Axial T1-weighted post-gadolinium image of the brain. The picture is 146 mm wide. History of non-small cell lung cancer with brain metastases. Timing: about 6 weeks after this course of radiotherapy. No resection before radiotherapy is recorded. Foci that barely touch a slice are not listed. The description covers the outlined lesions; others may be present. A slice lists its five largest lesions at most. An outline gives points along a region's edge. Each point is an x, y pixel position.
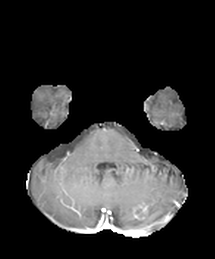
A faint lesion, 13 × 11 mm, lies in the left cerebellar hemisphere. Location in the picture: outline 142,203 148,205 147,217 144,220 136,220 130,211.